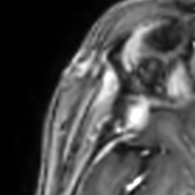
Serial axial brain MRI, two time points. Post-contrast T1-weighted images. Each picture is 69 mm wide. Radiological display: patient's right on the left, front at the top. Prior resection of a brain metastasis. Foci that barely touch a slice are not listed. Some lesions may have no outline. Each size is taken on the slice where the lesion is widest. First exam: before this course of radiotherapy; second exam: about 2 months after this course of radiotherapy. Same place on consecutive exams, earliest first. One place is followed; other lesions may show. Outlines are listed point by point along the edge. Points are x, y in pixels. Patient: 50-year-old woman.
First exam: 10 × 8 mm, 0.17 mL, outline (138, 109) (147, 109) (151, 112) (149, 126) (143, 132) (134, 132) (126, 125) (129, 115).
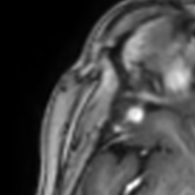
Second exam: 9 × 7 mm, 0.18 mL, outline (133, 106) (139, 106) (146, 114) (139, 123) (132, 125) (125, 119) (124, 114) (127, 109).
{"lesion": "metastasis at the surface of the right frontal region", "second exam": "measures 9 mm, previously 10 mm (volume 0.17 to 0.18 mL)"}